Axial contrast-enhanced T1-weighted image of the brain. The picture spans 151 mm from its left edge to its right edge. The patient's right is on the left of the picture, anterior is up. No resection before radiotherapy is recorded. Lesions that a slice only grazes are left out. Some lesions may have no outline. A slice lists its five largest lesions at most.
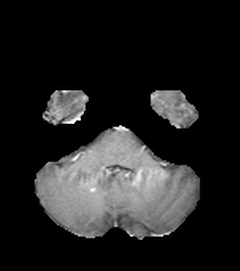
An enhancing lesion, 4 mm, lies in the right cerebellar hemisphere.